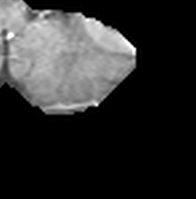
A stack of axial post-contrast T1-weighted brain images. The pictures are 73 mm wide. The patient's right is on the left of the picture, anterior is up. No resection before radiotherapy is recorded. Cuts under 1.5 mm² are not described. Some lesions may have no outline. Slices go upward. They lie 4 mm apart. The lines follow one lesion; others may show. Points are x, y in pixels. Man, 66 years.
Slice 1: the lesion has no outline here.
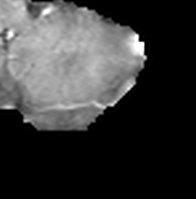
Slice 2: 5 × 5 mm, faint, (91, 70).
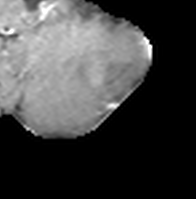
Slice 3: 10 × 8 mm, faint, (96, 74).
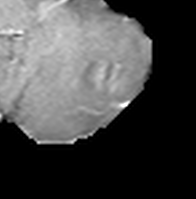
Slice 4: 10 × 7 mm, faint, (97, 71).
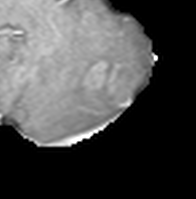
Slice 5: 12 × 9 mm, faint, (97, 75).
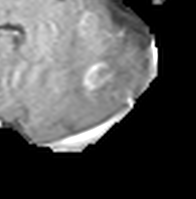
Slice 6: 17 × 10 mm, (98, 73).
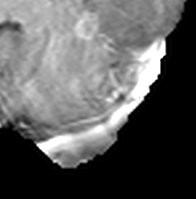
Slice 7: 5 × 5 mm, faint, (97, 72).
- There is a metastasis in the left cerebellar hemisphere.
- Overall size: 17 × 10 mm axially, 21 mm craniocaudally; volume 1.4 mL.